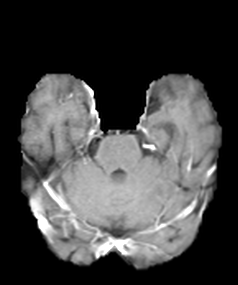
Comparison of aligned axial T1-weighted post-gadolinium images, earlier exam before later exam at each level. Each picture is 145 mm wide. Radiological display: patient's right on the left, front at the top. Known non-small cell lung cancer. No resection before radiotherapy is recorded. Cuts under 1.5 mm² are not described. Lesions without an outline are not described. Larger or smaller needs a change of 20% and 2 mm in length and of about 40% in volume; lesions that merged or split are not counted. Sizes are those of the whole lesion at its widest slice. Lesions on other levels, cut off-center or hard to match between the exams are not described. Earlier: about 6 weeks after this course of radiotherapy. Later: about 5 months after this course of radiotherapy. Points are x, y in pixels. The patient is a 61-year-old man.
Level 1, earlier: no lesion outlined.
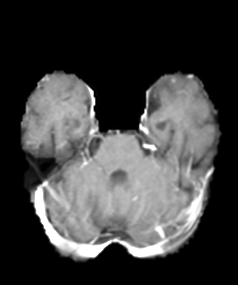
Level 1, later: the lesion in the left medial cerebellum has newly appeared (6 mm), (136, 196).
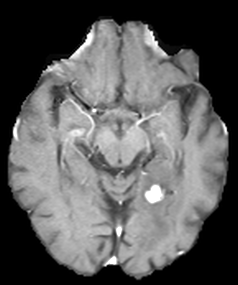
Level 2, earlier: lesion near the tentorium on the left, 15 mm, (155, 194).
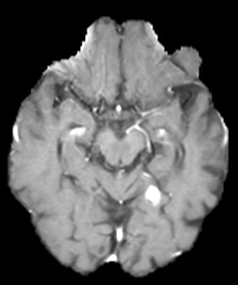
Level 2, later: the lesion near the tentorium on the left measures 14 mm, previously 15 mm (volume 1.8 to 1.1 mL), (152, 196).
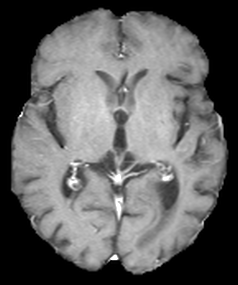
Level 3, earlier: lesion in the left temporo-insular region, 9 mm, faint, (184, 147).
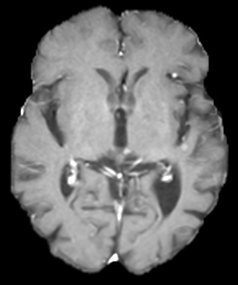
Level 3, later: the lesion in the left temporo-insular region is smaller: 7 mm, previously 9 mm, (184, 147).
Outlined metastases on the whole exam: two earlier, three now. Their volume is 1.3 mL, previously 2.1 mL. Among the lesions described: one smaller and one new.